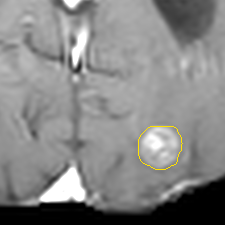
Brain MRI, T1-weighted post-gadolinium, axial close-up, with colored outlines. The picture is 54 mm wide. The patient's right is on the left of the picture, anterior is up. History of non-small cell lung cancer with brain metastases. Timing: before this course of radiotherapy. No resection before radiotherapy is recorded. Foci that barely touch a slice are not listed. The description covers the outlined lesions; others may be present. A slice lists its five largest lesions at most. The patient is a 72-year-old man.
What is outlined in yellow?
There is an enhancing nodule in the left parieto-occipital region, measuring 12 × 11 mm.